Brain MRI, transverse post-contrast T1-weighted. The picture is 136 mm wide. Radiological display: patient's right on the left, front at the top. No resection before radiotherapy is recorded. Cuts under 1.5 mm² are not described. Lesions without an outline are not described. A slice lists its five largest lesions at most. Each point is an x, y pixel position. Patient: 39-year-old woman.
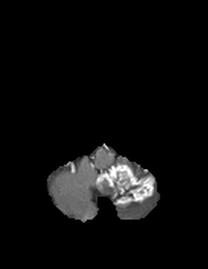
There is a metastasis in the left cerebellar hemisphere, measuring 40 × 28 mm. It has a non-enhancing center. Location in the picture: (122, 185).